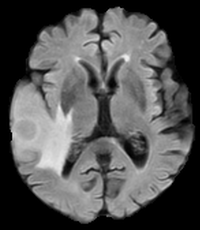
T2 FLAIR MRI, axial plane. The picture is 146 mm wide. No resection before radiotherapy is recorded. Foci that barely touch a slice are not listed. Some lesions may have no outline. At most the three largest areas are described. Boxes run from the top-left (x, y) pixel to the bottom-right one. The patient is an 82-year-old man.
Bright signal of 69 × 51 mm, edema or treatment change, lies around a 22 × 21 mm lesion in the right temporoparietal region. Extent of the bright signal: box (13, 86) to (72, 174).